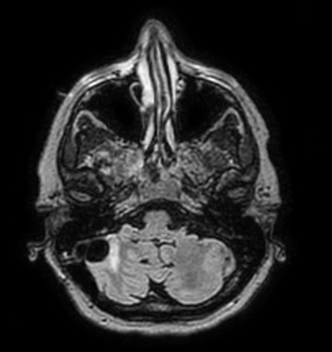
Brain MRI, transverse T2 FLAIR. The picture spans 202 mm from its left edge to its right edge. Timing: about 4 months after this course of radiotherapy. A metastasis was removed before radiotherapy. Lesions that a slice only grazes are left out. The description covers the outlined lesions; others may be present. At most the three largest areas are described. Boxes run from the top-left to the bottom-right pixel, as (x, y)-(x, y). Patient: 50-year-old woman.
Bright signal of 19 × 13 mm, edema or treatment change, lies around the site of surgery at the surface of the right cerebellar hemisphere. Extent of the bright signal: box (102, 241)-(121, 272).